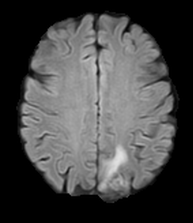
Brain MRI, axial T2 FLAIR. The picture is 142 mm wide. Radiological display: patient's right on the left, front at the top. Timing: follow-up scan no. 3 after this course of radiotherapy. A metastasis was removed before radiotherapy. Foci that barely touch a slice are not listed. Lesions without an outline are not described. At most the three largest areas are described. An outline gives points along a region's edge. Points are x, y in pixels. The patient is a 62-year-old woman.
Bright signal of 34 × 21 mm, edema or treatment change, lies around the site of surgery in the left parietal lobe. Extent of the bright signal: outline (117, 146) (122, 147) (127, 152) (128, 155) (128, 161) (122, 164) (119, 167) (118, 171) (114, 172) (109, 178) (109, 181) (119, 192) (116, 192) (109, 185) (108, 185) (104, 189) (100, 189) (99, 186) (105, 176) (106, 169) (106, 167) (102, 161) (104, 159) (109, 161) (111, 160) (116, 153). Bright signal of 10 × 3 mm, edema or treatment change, lies around the site of surgery in the left parietal lobe. Extent of the bright signal: (125, 177).